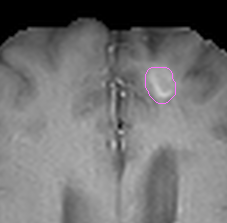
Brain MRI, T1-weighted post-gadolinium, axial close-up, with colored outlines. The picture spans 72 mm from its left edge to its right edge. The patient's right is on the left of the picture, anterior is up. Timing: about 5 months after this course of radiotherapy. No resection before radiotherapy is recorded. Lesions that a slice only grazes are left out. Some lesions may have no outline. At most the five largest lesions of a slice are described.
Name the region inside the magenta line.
In the left frontal lobe there is a metastasis, 12 × 9 mm.